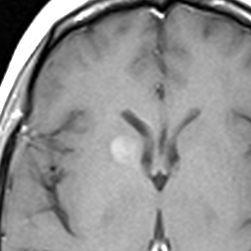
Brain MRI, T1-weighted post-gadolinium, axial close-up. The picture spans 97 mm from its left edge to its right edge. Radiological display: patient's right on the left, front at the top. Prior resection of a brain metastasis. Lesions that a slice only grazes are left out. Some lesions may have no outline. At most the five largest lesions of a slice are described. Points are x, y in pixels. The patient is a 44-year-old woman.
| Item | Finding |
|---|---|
| Lesion 1 | poorly enhancing lesion in the right cerebral hemisphere, 14 × 11 mm; (121, 149) |